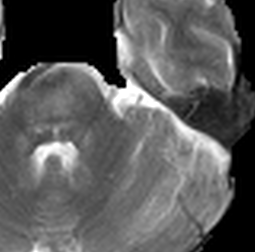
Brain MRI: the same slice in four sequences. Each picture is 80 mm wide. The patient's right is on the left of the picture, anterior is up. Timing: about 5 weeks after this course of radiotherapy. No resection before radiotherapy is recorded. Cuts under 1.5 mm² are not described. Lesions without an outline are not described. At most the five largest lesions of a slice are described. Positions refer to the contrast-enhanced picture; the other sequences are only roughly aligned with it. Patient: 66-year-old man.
T2-weighted image.
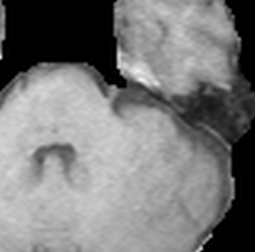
Unenhanced T1-weighted image.
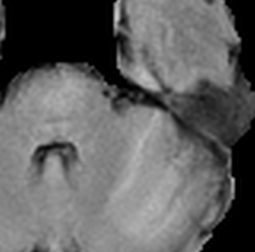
T2 FLAIR image.
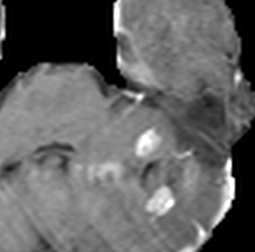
T1-weighted post-gadolinium image.
{"lesion 1": "enhancing metastasis in the left cerebellar hemisphere, 29 × 11 mm in two parts"}